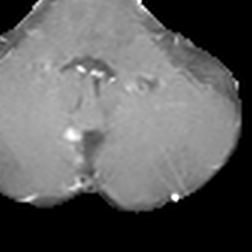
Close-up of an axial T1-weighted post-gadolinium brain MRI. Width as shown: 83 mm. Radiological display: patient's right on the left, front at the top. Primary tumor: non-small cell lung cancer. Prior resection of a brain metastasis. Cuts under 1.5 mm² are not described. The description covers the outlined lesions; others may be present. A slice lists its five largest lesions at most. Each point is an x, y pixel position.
Findings: There is an enhancing metastasis in the right medial cerebellum, measuring 7 × 5 mm. Location in the picture: (71, 134).
Impression: Enhancing nodule in the right medial cerebellum.